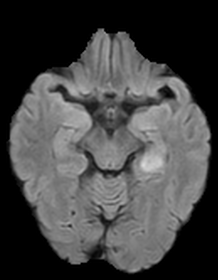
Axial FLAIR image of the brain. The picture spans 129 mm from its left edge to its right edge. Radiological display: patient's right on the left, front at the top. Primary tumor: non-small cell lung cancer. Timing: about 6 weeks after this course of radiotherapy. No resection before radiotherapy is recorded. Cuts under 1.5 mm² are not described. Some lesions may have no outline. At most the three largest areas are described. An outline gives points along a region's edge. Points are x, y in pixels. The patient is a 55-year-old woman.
Findings: Bright signal of 14 × 13 mm, edema or treatment change, lies around a 10 × 9 mm lesion in the left cerebral hemisphere. Extent of the bright signal: outline 148,150 162,159 164,167 146,174 140,169 138,162, with a gap at outline 149,155 158,160 158,168 154,170 147,170 143,163.
Impression: Perilesional edema.